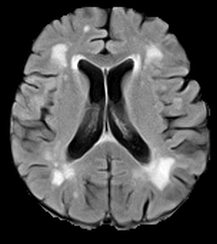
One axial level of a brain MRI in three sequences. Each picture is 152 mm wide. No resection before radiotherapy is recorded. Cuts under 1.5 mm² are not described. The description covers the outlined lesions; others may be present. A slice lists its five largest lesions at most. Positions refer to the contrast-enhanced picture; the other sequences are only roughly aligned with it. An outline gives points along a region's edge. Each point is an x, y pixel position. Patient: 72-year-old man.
FLAIR image.
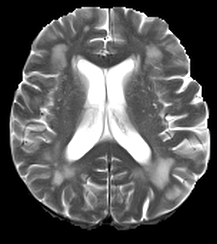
T2-weighted image.
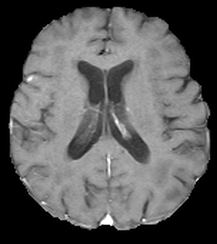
Contrast-enhanced T1-weighted image.
In the right frontal lobe there is a metastatic lesion, 9 × 4 mm. There is no edema around it at this level. Position: outline (32, 74) (35, 74) (38, 78) (26, 83) (27, 78).